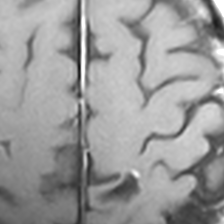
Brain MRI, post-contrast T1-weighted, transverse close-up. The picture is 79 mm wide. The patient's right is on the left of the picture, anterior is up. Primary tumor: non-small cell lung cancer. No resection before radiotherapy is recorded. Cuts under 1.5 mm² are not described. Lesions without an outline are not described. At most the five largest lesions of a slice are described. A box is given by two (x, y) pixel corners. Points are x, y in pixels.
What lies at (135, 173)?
A metastasis in the left frontoparietal region measures 4 mm.
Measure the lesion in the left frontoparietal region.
About 4 mm.
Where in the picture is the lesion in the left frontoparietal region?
Box (132, 169)-(141, 178).